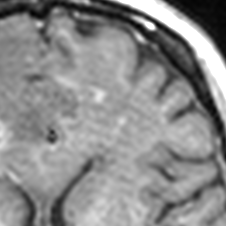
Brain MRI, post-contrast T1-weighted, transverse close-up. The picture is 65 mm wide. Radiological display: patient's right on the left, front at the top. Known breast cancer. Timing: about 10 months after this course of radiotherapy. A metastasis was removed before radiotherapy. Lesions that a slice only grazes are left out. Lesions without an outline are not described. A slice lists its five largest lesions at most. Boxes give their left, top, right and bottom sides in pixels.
{"lesion 1": "enhancing metastasis in the right cerebral hemisphere, 14 × 5 mm in the part shown; box left=0, top=117, right=16, bottom=164", "lesion 2": "metastasis in the left frontal lobe, 5 × 4 mm; box left=92, top=87, right=106, bottom=105"}